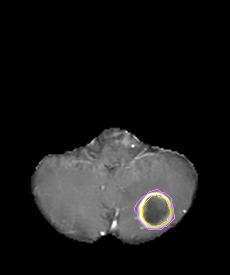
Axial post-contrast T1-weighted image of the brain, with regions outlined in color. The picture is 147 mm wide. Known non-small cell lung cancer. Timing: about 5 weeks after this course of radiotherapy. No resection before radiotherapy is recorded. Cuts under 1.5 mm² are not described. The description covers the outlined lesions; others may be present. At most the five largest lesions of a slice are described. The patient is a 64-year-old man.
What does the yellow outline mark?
The necrotic core, 20 × 18 mm.
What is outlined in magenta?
A ring-enhancing metastasis in the left cerebellar hemisphere measures 26 × 26 mm. It enhances as a rim around a necrotic center.